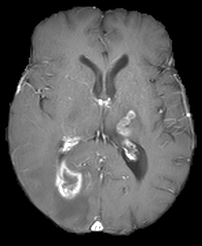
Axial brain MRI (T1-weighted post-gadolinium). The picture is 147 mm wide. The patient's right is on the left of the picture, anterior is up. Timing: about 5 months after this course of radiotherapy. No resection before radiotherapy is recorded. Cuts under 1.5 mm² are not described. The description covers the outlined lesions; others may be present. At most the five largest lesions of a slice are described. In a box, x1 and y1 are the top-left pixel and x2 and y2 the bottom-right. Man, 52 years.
Two lesions are outlined on this slice. There is an enhancing metastasis in the right parieto-occipital region, measuring 28 × 21 mm. A necrotic, non-enhancing core lies within it. Position: box x1=55 y1=162 x2=83 y2=200. A metastasis in the left deep gray matter measures 11 × 9 mm. In the picture: box x1=123 y1=109 x2=136 y2=122.